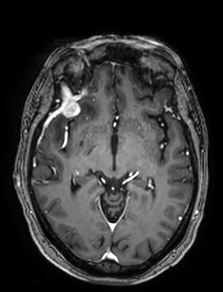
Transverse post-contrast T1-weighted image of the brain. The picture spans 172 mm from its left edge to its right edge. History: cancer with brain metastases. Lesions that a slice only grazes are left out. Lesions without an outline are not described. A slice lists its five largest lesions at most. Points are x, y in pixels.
- In the right frontotemporal region there is an enhancing lesion, 29 × 25 mm. In the picture: (70, 108).